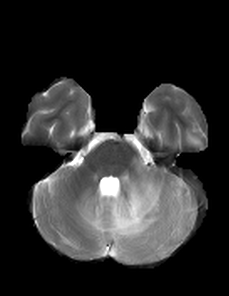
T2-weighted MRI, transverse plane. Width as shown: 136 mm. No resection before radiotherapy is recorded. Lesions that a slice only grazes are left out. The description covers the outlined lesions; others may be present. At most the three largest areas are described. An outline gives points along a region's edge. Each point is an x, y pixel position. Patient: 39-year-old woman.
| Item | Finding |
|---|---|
| Edema 1 | 65 × 62 mm in the left cerebellar hemisphere; outline 135,158 177,187 180,196 191,205 191,223 182,239 163,256 150,262 127,263 114,255 111,243 98,251 83,218 90,208 90,194 101,198 120,192 119,178 134,169, except outline 128,213 134,217 134,222 137,228 132,233 121,231 121,222 126,219 and outline 141,213 147,215 147,221 144,225 141,225 139,220 139,215 |